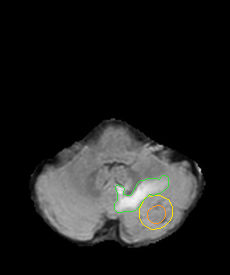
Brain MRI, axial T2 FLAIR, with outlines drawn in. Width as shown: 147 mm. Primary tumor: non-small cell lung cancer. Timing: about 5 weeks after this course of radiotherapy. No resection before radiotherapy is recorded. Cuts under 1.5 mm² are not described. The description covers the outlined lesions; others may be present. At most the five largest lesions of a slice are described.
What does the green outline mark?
FLAIR-bright signal (edema or treatment change), covering 3.8 cm² of this slice.
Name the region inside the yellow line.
A metastasis in the left cerebellar hemisphere measures 22 × 22 mm.
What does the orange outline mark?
The necrotic core, 12 × 11 mm.